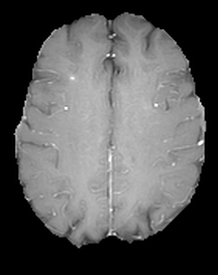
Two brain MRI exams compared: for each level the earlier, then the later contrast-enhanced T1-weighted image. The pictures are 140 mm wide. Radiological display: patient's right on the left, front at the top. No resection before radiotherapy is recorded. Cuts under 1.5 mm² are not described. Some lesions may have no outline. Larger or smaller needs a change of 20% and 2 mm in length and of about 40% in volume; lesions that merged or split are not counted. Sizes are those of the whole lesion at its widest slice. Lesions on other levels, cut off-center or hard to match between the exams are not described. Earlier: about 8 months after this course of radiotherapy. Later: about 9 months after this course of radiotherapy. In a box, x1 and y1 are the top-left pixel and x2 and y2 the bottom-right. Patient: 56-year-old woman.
Level 1, earlier: lesion in the right frontal lobe, 5 mm, box x1=69 y1=76 x2=76 y2=81.
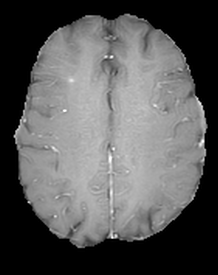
Level 1, later: the lesion in the right frontal lobe measures 4 mm against 5 mm before (volume 0.07 to 0.05 mL), box x1=68 y1=79 x2=74 y2=83.
Findings: Outlined metastases on the whole exam: one earlier, one now. Their volume is 0.05 mL, previously 0.07 mL.